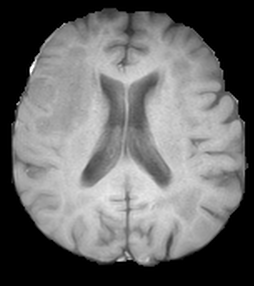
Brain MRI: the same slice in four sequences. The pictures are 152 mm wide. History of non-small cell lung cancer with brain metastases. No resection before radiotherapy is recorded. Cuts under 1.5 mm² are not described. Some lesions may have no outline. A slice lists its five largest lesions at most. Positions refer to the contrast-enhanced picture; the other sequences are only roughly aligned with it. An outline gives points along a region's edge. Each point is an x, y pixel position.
Pre-contrast T1-weighted image.
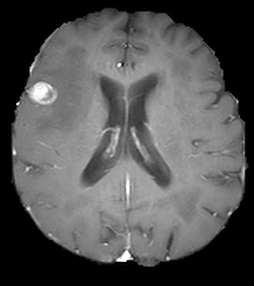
T1-weighted post-gadolinium image.
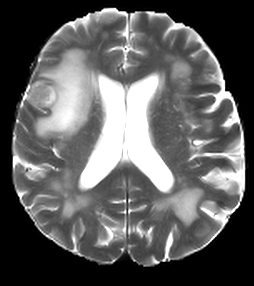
T2-weighted image.
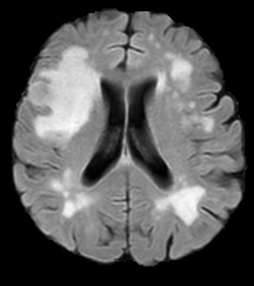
T2 FLAIR image.
{"lesion 1": "enhancing mass in the right frontal lobe, 23 × 18 mm, edema 61 × 39 mm; outline 33,80 45,80 56,88 58,98 52,105 51,115 47,115 43,110 34,107 30,102 28,96 28,85"}